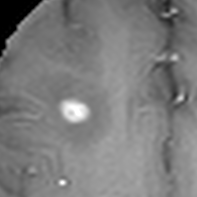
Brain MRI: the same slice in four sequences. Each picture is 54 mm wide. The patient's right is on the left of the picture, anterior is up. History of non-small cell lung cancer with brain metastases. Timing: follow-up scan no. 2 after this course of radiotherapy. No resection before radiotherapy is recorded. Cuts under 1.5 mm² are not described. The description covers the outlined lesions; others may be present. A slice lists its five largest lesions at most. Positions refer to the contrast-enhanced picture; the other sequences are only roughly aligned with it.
T1-weighted post-gadolinium image.
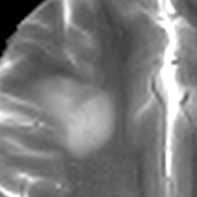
T2-weighted image.
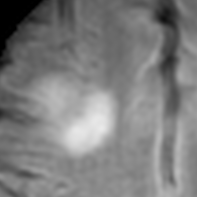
T2 FLAIR image.
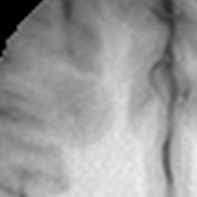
Unenhanced T1-weighted image.
- In the right frontal lobe there is an enhancing metastasis, 10 × 8 mm. Surrounding edema measures 26 × 21 mm on this slice.